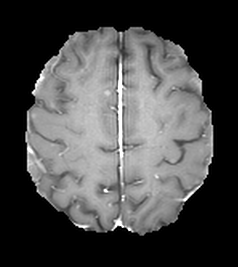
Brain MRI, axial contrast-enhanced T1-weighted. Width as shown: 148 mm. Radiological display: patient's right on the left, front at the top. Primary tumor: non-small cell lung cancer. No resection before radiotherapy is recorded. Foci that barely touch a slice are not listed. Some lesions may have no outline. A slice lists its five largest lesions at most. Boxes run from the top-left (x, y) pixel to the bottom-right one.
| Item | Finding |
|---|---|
| Lesion 1 | lesion in the right frontal lobe, 5 mm, faint; box (104, 89) to (111, 96) |